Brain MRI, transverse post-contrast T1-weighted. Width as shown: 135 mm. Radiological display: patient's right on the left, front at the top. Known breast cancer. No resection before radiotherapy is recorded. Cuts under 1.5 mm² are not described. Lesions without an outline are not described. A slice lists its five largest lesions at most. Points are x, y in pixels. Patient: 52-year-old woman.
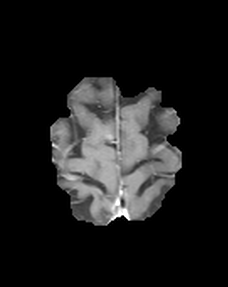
Findings: A poorly enhancing lesion, 6 × 5 mm, lies in the paramedian frontal region. Position: (110, 136).
Impression: Faint lesion in the paramedian frontal region.